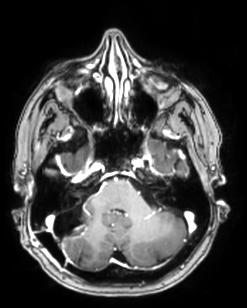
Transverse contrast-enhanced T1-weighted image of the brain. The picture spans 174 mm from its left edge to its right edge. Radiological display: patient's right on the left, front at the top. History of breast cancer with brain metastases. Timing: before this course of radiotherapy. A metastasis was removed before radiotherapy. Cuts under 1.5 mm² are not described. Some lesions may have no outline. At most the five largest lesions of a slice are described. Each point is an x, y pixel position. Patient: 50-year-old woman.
- There is enhancing tissue at the site of surgery over the right cerebellar hemisphere, measuring 24 mm from end to end in two parts. Location in the picture: parts at (75, 237) and (85, 210).
- Enhancing tissue at the operated site at the surface of the right cerebellar hemisphere measures 9 × 4 mm. Position: (79, 227).